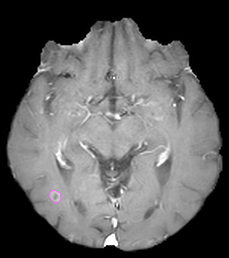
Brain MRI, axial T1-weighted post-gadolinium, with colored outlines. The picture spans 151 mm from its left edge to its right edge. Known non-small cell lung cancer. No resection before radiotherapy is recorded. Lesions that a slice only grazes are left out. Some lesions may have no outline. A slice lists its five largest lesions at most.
Magenta: tumor.
A faint lesion in the right temporo-occipital region measures 8 × 7 mm.